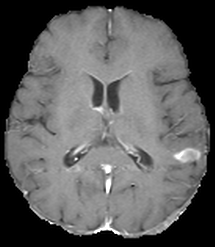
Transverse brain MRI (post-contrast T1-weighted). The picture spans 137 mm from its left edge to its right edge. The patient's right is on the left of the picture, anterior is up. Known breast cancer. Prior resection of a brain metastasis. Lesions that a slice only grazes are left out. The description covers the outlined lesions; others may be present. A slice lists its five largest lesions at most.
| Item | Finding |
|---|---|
| Lesion 1 | enhancing tissue at the operated site in the left temporoparietal region, 20 × 12 mm |